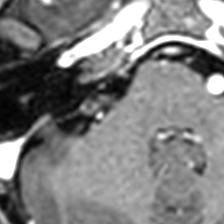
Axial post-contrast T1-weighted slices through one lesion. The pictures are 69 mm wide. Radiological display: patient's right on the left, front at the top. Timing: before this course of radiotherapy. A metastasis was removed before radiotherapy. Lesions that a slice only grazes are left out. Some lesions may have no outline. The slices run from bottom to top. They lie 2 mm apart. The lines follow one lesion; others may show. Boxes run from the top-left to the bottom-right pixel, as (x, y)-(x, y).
Slice 1: the lesion has no outline here.
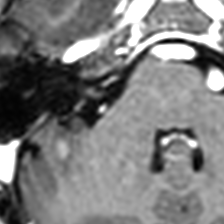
Slice 2: 7 × 5 mm, box (54, 138)-(71, 161).
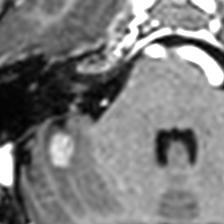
Slice 3: 12 × 10 mm, box (47, 132)-(74, 168).
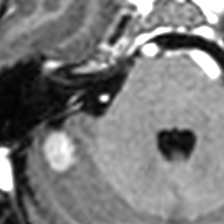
Slice 4: 14 × 12 mm, box (41, 132)-(77, 171).
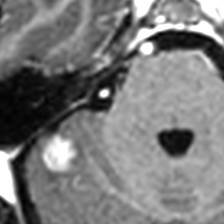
Slice 5: 12 × 11 mm, box (41, 135)-(77, 174).
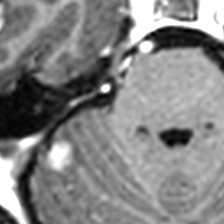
Slice 6: 10 × 8 mm, box (47, 138)-(74, 171).
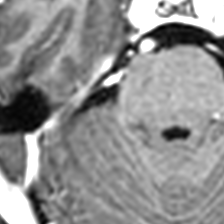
Slice 7: 5 mm, faint, box (57, 148)-(67, 163).
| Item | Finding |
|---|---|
| Lesion | enhancing tissue at the operated site in the right cerebellar hemisphere |
| Size | 14 × 12 mm axial, 11 mm high, 0.76 mL |